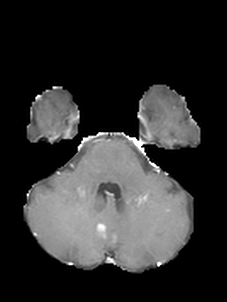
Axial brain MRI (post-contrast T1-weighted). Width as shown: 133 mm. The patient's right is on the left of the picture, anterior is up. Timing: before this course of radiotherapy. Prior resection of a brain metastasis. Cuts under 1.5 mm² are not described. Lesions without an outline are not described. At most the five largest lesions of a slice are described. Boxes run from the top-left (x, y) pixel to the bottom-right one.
In the right medial cerebellum there is an enhancing metastasis, 10 × 8 mm. Location in the picture: box (95, 223) to (107, 238).